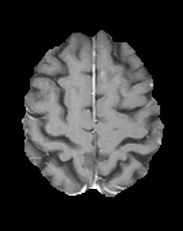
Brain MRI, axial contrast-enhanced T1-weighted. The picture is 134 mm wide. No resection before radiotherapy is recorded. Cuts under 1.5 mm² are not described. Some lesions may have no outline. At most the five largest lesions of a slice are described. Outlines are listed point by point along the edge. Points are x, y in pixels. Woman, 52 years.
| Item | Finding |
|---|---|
| Lesion 1 | lesion in the left frontal lobe, 9 × 5 mm, faint; outline 102,70 105,70 107,73 108,79 107,81 103,81 101,79 101,71 |